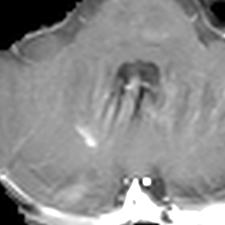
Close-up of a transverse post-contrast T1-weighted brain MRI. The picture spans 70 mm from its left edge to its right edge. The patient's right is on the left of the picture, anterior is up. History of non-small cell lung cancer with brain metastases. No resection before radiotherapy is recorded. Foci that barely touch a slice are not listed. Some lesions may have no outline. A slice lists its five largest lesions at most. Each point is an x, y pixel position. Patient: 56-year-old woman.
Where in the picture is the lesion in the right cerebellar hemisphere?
(89, 140).
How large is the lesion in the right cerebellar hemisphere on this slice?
About 9 × 4 mm.
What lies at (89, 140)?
There is an enhancing nodule in the right cerebellar hemisphere, measuring 9 × 4 mm.